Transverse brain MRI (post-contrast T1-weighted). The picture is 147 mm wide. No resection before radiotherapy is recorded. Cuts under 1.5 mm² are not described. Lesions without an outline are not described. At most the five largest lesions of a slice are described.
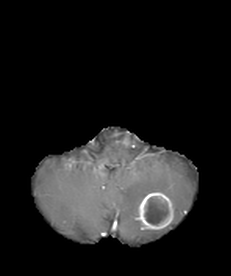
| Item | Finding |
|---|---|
| Lesion 1 | ring-enhancing lesion in the left cerebellar hemisphere, 26 × 25 mm, rim-enhancing |